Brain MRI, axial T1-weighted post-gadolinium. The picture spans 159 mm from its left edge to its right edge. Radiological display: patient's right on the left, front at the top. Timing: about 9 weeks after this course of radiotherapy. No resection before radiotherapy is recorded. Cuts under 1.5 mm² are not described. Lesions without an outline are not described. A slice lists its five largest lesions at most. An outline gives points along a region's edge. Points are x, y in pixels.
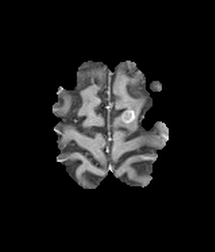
In the left frontal lobe there is a metastasis, 12 × 11 mm. A necrotic, non-enhancing core lies within it. Position: outline (127, 109) (132, 109) (136, 113) (136, 120) (133, 123) (123, 123) (121, 121) (121, 114).